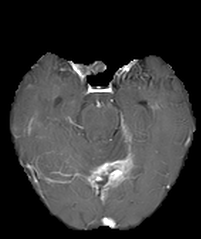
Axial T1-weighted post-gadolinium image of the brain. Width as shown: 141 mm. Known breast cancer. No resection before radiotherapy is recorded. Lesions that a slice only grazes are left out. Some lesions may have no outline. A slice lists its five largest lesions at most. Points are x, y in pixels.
On both sides of the midline there is an enhancing metastasis, 38 × 25 mm. A small part of it does not enhance. In the picture: (110, 175).